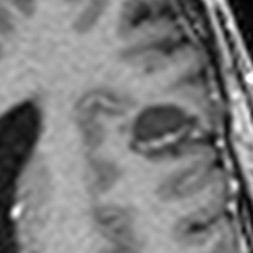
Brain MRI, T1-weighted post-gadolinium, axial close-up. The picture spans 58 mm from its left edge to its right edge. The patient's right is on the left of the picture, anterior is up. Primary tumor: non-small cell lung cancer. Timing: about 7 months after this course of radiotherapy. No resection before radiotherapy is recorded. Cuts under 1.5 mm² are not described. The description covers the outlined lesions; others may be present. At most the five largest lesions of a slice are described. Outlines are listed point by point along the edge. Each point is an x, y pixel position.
{"lesion 1": "largely non-enhancing lesion in the left frontal lobe, 13 × 10 mm; outline 145,111 176,112 184,121 180,142 165,151 139,150 129,130"}